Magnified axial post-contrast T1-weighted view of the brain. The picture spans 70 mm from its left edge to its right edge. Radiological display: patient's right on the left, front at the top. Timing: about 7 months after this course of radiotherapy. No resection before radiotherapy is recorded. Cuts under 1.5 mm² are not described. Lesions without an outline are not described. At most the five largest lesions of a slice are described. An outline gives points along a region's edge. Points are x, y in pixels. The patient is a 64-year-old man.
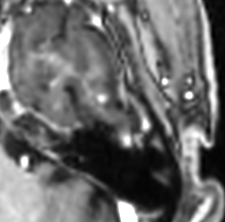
There is an enhancing nodule in the left temporal lobe, measuring 5 × 4 mm. Location in the picture: outline 100,92 107,92 112,96 107,106 96,102 95,97.